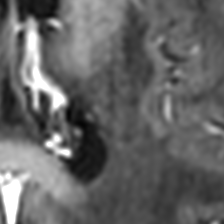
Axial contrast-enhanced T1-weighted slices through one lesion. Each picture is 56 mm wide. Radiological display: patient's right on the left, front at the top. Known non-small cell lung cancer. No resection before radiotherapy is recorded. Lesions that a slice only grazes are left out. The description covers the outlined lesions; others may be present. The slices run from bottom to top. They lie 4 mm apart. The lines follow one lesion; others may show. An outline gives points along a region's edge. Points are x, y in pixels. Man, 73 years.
Slice 1: the lesion has no outline here.
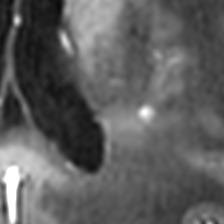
Slice 2: 12 × 6 mm, outline 146,106 153,110 154,117 137,134 107,129 107,123.
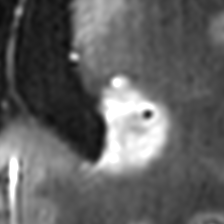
Slice 3: 25 × 21 mm, outline 118,76 162,103 170,116 170,141 162,156 137,174 104,174 94,167 106,142 98,105.
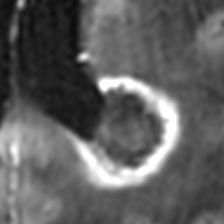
Slice 4: 30 × 27 mm, with a necrotic core, outline 100,73 140,77 166,91 183,112 179,149 141,187 100,191 90,185 67,138 75,133 90,141 101,132 105,122.
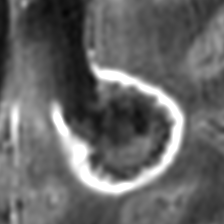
Slice 5: 35 × 32 mm, with a necrotic core, outline 93,61 162,86 187,112 175,166 121,199 92,195 71,175 49,119 53,101 78,116 96,100.
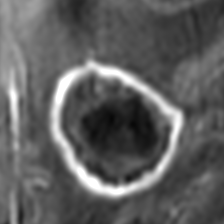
Slice 6: 37 × 32 mm, with a necrotic core, outline 89,56 139,74 188,116 163,181 118,203 85,194 48,139 53,84.
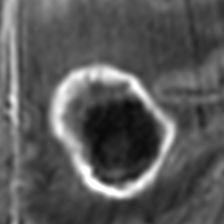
Slice 7: 36 × 30 mm, with a necrotic core, outline 93,61 138,74 179,124 159,182 125,203 89,194 49,131 54,87.
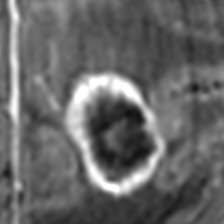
Slice 8: 32 × 24 mm, with a necrotic core, outline 106,69 142,89 167,136 155,177 121,199 89,185 61,124 74,82.
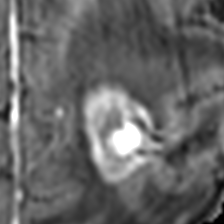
Slice 9: 24 × 17 mm, with a necrotic core, outline 101,86 126,91 149,110 151,139 158,144 150,161 121,182 106,181 90,156 82,109 87,95.
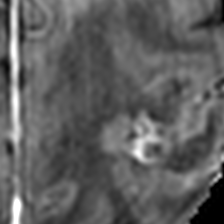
Slice 10: 18 × 14 mm, outline 142,109 170,134 171,149 153,167 101,154 102,126.
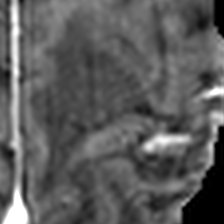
Slice 11: the lesion has no outline here.
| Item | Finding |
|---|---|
| Lesion | centrally necrotic metastasis in the left frontoparietal region |
| Size | 37 × 32 mm axial, 35 mm high, 17 mL |
| Necrotic core | 40% |